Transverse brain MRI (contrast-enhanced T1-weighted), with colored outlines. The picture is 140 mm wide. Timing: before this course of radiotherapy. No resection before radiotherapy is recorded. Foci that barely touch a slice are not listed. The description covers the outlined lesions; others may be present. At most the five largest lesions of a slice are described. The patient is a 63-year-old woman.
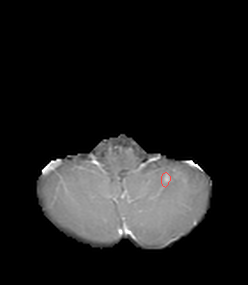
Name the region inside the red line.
There is a faint lesion in the left cerebellar hemisphere, measuring 8 × 5 mm.